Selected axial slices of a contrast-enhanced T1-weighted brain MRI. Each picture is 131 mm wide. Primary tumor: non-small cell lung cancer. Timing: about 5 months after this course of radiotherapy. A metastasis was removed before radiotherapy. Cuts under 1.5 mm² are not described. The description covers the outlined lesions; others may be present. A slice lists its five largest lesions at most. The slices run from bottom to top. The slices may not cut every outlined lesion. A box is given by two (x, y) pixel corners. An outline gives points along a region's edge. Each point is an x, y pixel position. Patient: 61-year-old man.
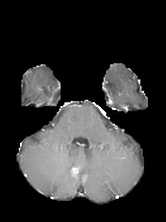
Slice 1: Metastasis in the right medial cerebellum, 12 × 9 mm; lesion in the left medial cerebellum, 8 × 6 mm, (84, 177).
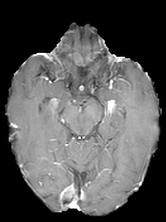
Slice 2: Enhancing tissue at the operated site near the tentorium on the right, 8 × 5 mm.
{"metastases": "2, total 1.1 mL", "largest by volume": "12 × 9 mm in the right medial cerebellum", "operated site": "near the tentorium on the right, 8 × 5 mm"}